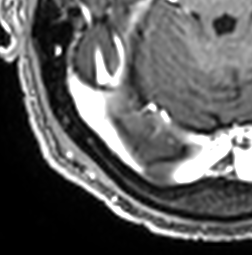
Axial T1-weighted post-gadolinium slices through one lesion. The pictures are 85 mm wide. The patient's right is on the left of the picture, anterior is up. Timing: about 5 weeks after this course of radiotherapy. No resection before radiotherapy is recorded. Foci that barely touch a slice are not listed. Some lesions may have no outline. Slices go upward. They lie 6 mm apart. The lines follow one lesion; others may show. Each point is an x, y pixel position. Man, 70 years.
Slice 1: the lesion has no outline here.
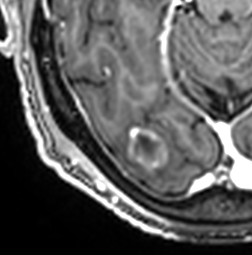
Slice 2: 17 × 12 mm, with a necrotic core, (145, 147).
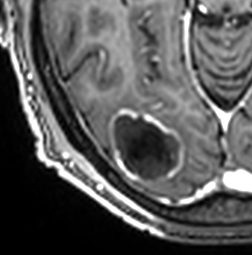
Slice 3: 29 × 23 mm, with a necrotic core, (145, 149).
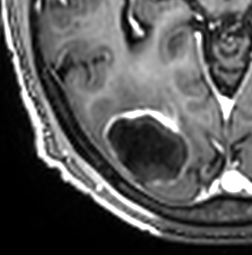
Slice 4: 32 × 27 mm, with a necrotic core, (149, 146).
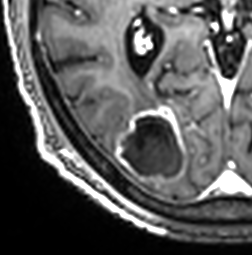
Slice 5: 28 × 25 mm, with a necrotic core, (151, 148).
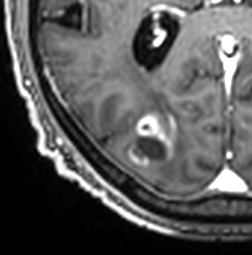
Slice 6: 21 × 17 mm, with a necrotic core, (154, 138).
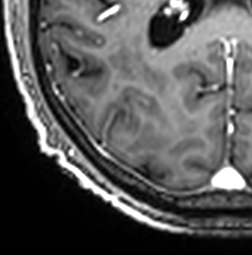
Slice 7: the lesion has no outline here.
Findings: The images show a ring-enhancing metastasis in the right parieto-occipital region. It measures 32 × 27 mm in the axial plane and 28 mm in total height, with a volume of 11 mL. The non-enhancing core makes up 66% of its volume.